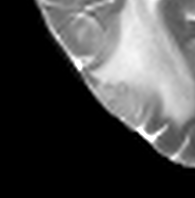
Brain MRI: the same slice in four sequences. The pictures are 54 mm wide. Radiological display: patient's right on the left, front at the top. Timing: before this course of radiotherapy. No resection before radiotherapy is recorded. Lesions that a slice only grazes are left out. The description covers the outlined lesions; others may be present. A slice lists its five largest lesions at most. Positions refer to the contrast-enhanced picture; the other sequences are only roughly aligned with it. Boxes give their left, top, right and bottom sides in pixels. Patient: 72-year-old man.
T2-weighted image.
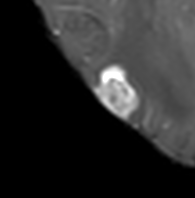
Post-contrast T1-weighted image.
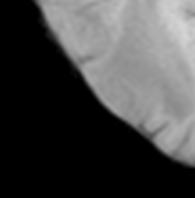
Unenhanced T1-weighted image.
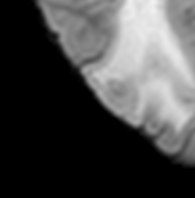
T2 FLAIR image.
An enhancing metastasis, 17 × 14 mm, lies in the right parieto-occipital region. Bright T2/FLAIR signal (edema or treatment change) of 41 × 29 mm surrounds it. Position: box left=92, top=60, right=143, bottom=120.